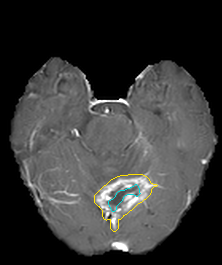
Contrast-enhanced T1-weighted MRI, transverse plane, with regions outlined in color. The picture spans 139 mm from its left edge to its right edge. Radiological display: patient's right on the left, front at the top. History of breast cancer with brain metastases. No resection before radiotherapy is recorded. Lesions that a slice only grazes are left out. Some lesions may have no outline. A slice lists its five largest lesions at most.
Yellow: tumor; cyan: necrotic core.
- On both sides of the midline there is a metastasis, 40 × 32 mm. Its center does not enhance, in keeping with necrosis.